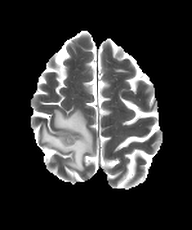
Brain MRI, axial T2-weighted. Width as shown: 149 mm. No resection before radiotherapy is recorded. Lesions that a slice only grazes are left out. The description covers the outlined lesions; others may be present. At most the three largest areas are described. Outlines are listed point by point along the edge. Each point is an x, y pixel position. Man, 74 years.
Edema of 46 × 24 mm surrounds a 20 × 16 mm lesion in the right frontoparietal region. Extent of the bright signal: outline 58,113 61,114 61,122 63,124 76,113 82,114 86,120 85,126 88,128 88,131 93,137 94,149 92,154 83,154 84,166 82,167 75,164 77,146 81,145 83,148 88,149 89,142 82,134 75,133 75,130 71,125 68,124 60,130 56,130 54,121. A further patch of bright signal, 19 × 11 mm, borders the same lesion. Extent of the bright signal: outline 45,129 52,143 59,149 53,150 45,145 41,146 41,134.